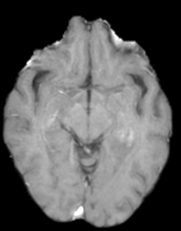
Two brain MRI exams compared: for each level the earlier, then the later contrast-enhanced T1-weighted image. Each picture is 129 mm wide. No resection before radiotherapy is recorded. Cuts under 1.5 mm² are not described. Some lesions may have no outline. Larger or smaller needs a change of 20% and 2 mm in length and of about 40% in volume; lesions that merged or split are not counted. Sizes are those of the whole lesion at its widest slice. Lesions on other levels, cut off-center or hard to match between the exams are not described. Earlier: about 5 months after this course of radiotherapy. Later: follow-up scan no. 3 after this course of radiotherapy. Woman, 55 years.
Level 1, earlier: lesion in the left cerebral hemisphere, 14 mm, faint.
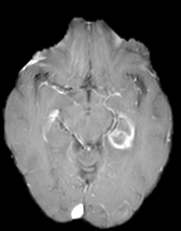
Level 1, later: the lesion in the left cerebral hemisphere increased from 14 to 31 mm (volume 0.9 to 3.9 mL).
Outlined metastases on the whole exam: one earlier, one now. Their total volume went from 0.9 to 3.9 mL. Among the lesions described: one larger.